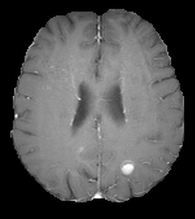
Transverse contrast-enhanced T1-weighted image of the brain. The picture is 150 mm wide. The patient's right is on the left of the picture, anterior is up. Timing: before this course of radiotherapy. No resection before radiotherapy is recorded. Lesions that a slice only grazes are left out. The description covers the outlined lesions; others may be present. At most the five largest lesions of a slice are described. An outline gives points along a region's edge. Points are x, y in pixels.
- In the right parietal lobe there is a faint lesion, 5 × 4 mm. In the picture: outline 80,146 83,147 83,151 78,152 78,148.
- An enhancing metastasis, 14 × 12 mm, lies in the left parietal lobe. In the picture: outline 127,159 130,159 135,162 135,171 133,174 129,176 124,176 119,171 119,166 121,162.